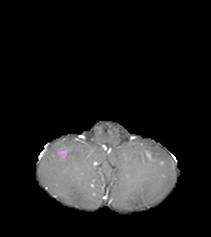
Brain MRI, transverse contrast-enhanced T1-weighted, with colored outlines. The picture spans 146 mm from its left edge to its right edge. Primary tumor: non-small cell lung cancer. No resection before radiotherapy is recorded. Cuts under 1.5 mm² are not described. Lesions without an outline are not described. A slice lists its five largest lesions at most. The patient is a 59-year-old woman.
Magenta: tumor.
Findings: A lesion in the right cerebellar hemisphere measures 7 × 6 mm. Its enhancement is faint at this level.